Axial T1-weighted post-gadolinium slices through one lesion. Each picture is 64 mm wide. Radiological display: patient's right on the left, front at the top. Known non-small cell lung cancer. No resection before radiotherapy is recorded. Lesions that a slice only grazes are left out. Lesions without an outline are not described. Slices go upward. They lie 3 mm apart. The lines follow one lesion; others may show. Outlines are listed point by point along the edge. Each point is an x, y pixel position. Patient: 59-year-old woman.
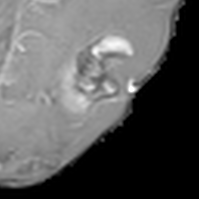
Slice 1: the lesion has no outline here.
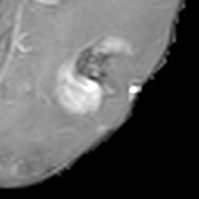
Slice 2: 24 × 7 mm, faint, outline 92,37 97,39 97,43 68,66 64,78 66,93 64,100 58,101 55,97 55,74 58,65 77,46.
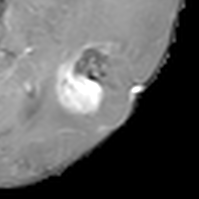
Slice 3: 23 × 8 mm, faint, outline 88,39 100,39 104,48 88,49 78,61 66,68 61,74 58,90 53,92 51,74 55,65 71,49.
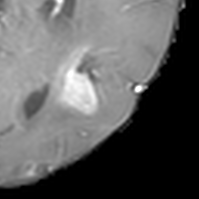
Slice 4: 19 × 6 mm, faint, outline 82,42 90,42 92,44 89,54 71,69 61,88 56,89 55,77 58,68 66,60 74,46.
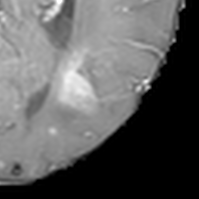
Slice 5: 16 × 6 mm, faint, outline 76,47 86,53 83,63 76,70 67,71 55,90 53,86 55,71.
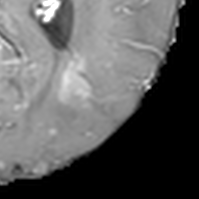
Slice 6: 15 × 5 mm, outline 74,55 79,55 83,62 75,71 64,97 59,98 58,81 61,71.
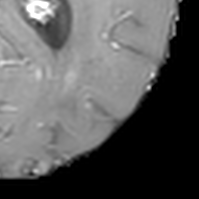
Slice 7: 10 × 6 mm, faint, outline 72,64 80,69 80,81 74,91 65,92 61,88 61,75.
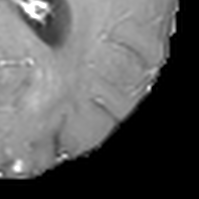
Slice 8: the lesion has no outline here.
Findings: The images show an enhancing lesion in the left cerebral hemisphere. It measures 24 × 7 mm in the axial plane and 20 mm in total height, with a volume of 1.1 mL.